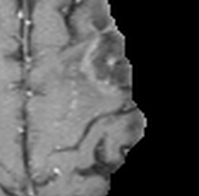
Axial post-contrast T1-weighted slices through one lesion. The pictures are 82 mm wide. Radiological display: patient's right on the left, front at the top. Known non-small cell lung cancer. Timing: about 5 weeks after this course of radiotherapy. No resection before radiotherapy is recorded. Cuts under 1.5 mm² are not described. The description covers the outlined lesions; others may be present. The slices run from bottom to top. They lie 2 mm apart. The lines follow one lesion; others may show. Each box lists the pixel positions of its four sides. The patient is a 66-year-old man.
Slice 1: the lesion has no outline here.
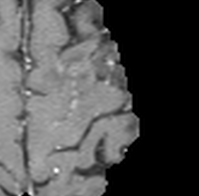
Slice 2: 5 mm, faint, box left=68, top=67, right=79, bottom=76.
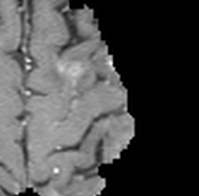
Slice 3: 13 × 10 mm, box left=56, top=60, right=86, bottom=83.
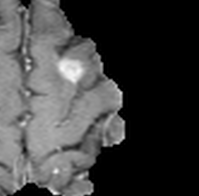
Slice 4: 14 × 11 mm, box left=55, top=57, right=86, bottom=84.
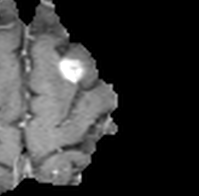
Slice 5: 14 × 10 mm, box left=57, top=57, right=89, bottom=84.
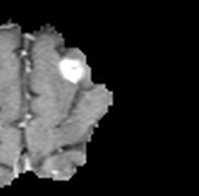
Slice 6: 14 × 11 mm, box left=55, top=57, right=86, bottom=84.
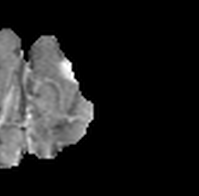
Slice 7: 10 × 7 mm, faint, box left=60, top=60, right=76, bottom=82.
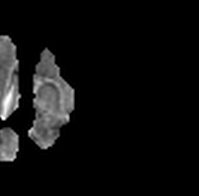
Slice 8: the lesion has no outline here.
The images show an enhancing lesion in the left frontal region. Overall size: 14 × 11 mm axially, 12 mm craniocaudally; volume 0.89 mL.